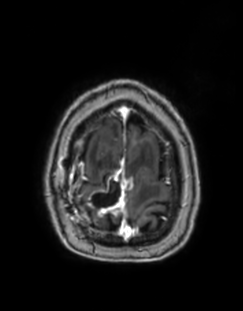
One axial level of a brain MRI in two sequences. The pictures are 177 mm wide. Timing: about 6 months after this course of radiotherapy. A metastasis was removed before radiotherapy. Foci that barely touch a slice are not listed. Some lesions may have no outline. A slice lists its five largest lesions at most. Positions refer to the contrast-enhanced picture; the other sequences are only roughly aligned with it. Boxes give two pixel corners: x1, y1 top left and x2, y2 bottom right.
T1-weighted post-gadolinium image.
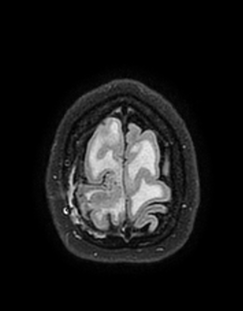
T2 FLAIR image.
{"lesion 1": "enhancing tissue at the operated site in the right frontoparietal region, 45 × 30 mm, non-enhancing center, edema 43 × 23 mm beside it; box x1=87 y1=161 x2=134 y2=218"}